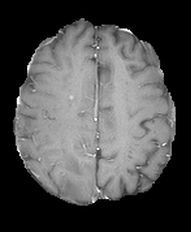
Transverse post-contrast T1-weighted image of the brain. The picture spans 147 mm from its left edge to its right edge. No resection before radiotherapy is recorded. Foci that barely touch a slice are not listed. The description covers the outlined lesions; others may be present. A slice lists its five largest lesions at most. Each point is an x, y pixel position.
A poorly enhancing lesion in the right frontal lobe measures 5 mm. Location in the picture: (70, 96).